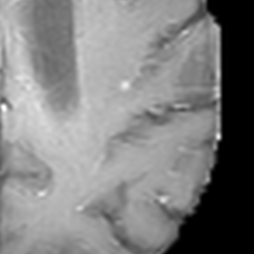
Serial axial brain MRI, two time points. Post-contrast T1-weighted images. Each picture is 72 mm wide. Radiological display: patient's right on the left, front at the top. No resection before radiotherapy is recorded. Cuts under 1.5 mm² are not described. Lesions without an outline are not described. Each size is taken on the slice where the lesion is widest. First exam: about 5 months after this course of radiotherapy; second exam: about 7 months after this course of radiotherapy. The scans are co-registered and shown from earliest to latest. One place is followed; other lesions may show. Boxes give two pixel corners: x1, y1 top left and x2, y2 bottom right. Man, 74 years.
First exam: 4 mm, 0.07 mL, faint, box x1=118 y1=79 x2=129 y2=91.
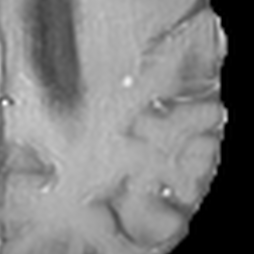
Second exam: 4 mm, 0.04 mL, box x1=122 y1=76 x2=133 y2=87.
Target: a metastasis in the left frontoparietal region. On the second exam, it measures 4 mm, previously 4 mm (volume 0.07 to 0.04 mL).